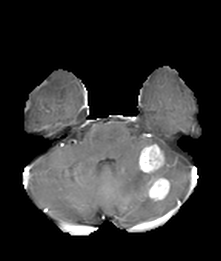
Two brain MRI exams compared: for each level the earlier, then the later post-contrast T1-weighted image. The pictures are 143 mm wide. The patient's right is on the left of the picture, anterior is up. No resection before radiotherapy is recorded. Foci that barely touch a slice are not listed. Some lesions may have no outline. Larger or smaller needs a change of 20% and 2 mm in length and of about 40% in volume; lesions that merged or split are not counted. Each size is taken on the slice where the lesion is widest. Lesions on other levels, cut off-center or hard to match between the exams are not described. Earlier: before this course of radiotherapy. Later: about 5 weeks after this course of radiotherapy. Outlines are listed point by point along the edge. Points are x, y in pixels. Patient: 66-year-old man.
Level 1, earlier: lesion in the left cerebellar hemisphere, 23 mm, parts at outline (151, 144) (161, 146) (165, 150) (165, 161) (156, 172) (147, 174) (140, 169) (138, 156) (144, 147) and outline (163, 177) (170, 179) (171, 192) (168, 198) (155, 202) (148, 197) (147, 191) (152, 182).
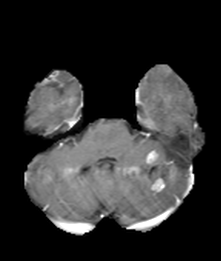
Level 1, later: the lesion in the left cerebellar hemisphere has a volume of 2.1 mL, previously 5.8 mL, parts at outline (151, 149) (156, 149) (159, 152) (159, 158) (154, 166) (146, 163) (146, 154) and outline (158, 178) (162, 178) (165, 182) (165, 189) (157, 194) (152, 192) (151, 186).
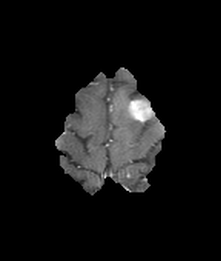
Level 2, earlier: lesion in the left frontal lobe, 21 mm, outline (139, 98) (148, 100) (152, 107) (154, 116) (149, 123) (141, 124) (135, 121) (127, 109) (131, 100).
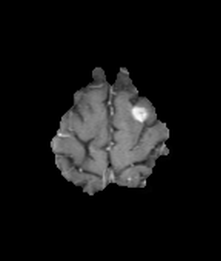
Level 2, later: the lesion in the left frontal lobe decreased from 21 to 14 mm (volume 2.3 to 0.89 mL), outline (136, 106) (145, 107) (151, 113) (151, 118) (146, 123) (140, 123) (131, 117) (131, 109).
Findings: Outlined metastases on the whole exam: three earlier, two now. Their volume is 3.0 mL, previously 8.1 mL. Among the lesions described: one smaller.